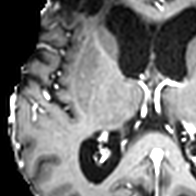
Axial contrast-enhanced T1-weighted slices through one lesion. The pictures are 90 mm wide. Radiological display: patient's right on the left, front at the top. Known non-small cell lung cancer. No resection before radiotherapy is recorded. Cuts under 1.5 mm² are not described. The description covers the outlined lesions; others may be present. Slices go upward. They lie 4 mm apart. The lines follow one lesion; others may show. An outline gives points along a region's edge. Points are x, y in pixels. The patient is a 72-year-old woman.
Slice 1: the lesion has no outline here.
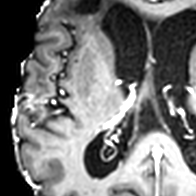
Slice 2: 10 × 9 mm, outline 28,93 42,101 36,112 23,109 21,105 21,100.
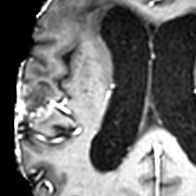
Slice 3: 20 × 14 mm, with a necrotic core, outline 41,80 49,80 54,83 56,96 47,112 42,117 34,118 29,113 23,113 21,100 30,85.
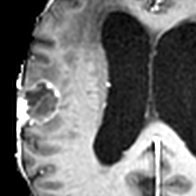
Slice 4: 22 × 18 mm, with a necrotic core, outline 41,80 49,80 58,89 60,110 53,121 45,125 34,125 27,120 27,111 22,100 24,92 33,83.
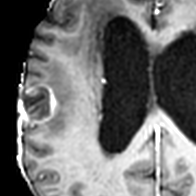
Slice 5: 20 × 18 mm, with a necrotic core, outline 41,83 54,89 59,107 53,121 34,126 18,110 18,100.
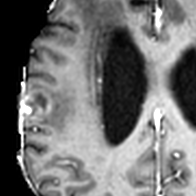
Slice 6: 16 × 15 mm, with a necrotic core, outline 35,88 47,91 53,106 40,121 31,120 19,110 20,101.
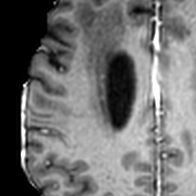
Slice 7: the lesion has no outline here.
{"lesion": "ring-enhancing lesion in the right frontoparietal region", "size": "22 × 18 mm axial, 19 mm high, 3.7 mL", "necrotic core": "36%"}